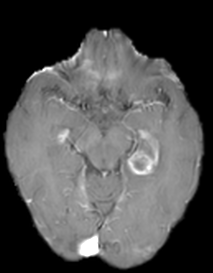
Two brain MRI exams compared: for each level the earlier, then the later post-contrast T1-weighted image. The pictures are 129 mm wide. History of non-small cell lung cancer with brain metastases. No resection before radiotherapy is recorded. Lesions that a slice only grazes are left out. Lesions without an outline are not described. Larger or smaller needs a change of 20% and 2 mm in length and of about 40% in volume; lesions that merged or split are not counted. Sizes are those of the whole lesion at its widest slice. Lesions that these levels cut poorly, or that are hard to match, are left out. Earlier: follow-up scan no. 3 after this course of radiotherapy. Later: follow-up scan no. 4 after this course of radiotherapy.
Level 1, earlier: lesion in the left cerebral hemisphere, 31 mm.
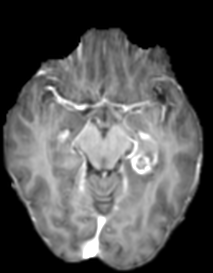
Level 1, later: the lesion in the left cerebral hemisphere is smaller: 22 mm, previously 31 mm (volume 3.9 to 2.5 mL).
Outlined metastases on the whole exam: one earlier, one now. Their total volume went from 3.9 to 2.5 mL. Among the lesions described: one smaller.